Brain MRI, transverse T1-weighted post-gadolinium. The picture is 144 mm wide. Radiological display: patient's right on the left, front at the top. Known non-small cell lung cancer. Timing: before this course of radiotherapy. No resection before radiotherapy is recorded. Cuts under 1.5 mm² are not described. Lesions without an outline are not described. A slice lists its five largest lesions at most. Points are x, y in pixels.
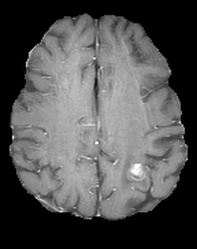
- In the left parietal lobe there is an enhancing lesion, 14 × 13 mm. A small part of it does not enhance. In the picture: (136, 172).